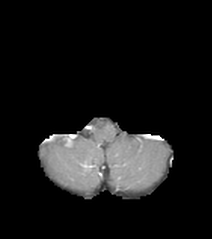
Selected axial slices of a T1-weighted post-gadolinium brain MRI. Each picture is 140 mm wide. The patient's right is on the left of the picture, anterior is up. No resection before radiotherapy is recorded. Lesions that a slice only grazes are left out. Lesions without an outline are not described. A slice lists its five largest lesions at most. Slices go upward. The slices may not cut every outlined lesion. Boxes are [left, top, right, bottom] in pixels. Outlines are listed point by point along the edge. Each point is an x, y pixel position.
Slice 1: Faint lesion in the left cerebellar hemisphere, 6 × 5 mm, (139, 150).
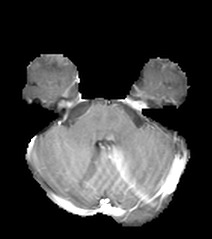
Slice 2: Lesion near the tentorium on the right, 3 mm, (66, 190).
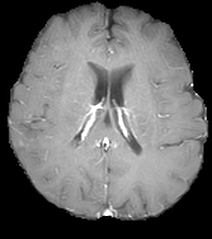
Slice 3: Poorly enhancing lesion in the right parietal lobe, 4 mm, (20, 143).
- The exam shows three outlined metastases, 0.23 mL in all.
- The largest by volume, 6 × 5 mm, is in the left cerebellar hemisphere.